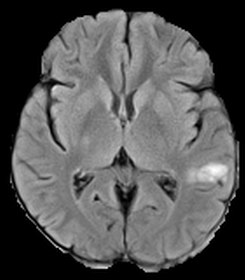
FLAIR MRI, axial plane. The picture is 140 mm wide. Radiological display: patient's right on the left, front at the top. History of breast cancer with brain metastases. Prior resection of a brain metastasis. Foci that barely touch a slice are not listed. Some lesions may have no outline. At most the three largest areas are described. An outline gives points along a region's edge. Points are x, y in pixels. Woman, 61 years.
An area of bright signal 24 × 11 mm across, edema or treatment change, touches no outlined lesion on this slice. Extent of the bright signal: outline 212,162 219,162 227,168 223,176 211,183 187,181 187,171 190,168 196,169.